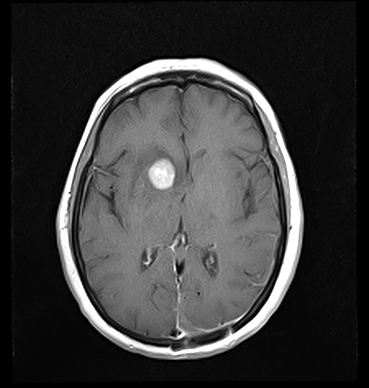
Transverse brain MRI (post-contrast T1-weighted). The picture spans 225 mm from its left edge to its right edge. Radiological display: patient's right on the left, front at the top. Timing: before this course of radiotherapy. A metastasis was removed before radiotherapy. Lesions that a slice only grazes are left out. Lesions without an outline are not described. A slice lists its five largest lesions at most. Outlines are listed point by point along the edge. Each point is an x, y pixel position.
Findings: An enhancing metastasis, 21 × 20 mm, lies in the right cerebral hemisphere. Position: outline (160, 157) (172, 159) (177, 167) (176, 181) (169, 190) (156, 190) (147, 182) (146, 167).
Impression: Metastasis in the right cerebral hemisphere.